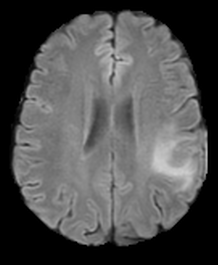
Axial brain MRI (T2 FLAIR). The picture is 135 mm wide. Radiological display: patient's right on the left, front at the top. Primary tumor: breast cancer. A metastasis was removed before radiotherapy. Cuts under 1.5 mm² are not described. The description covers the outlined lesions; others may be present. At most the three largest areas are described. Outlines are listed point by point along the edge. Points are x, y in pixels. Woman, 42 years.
Bright signal of 43 × 32 mm, edema or treatment change, lies around the site of surgery in the left cerebral hemisphere. Extent of the bright signal: outline (167, 124) (175, 124) (177, 132) (180, 135) (193, 137) (193, 140) (187, 140) (183, 143) (168, 143) (159, 152) (159, 155) (167, 167) (185, 167) (192, 161) (196, 162) (197, 173) (193, 185) (184, 192) (173, 191) (167, 181) (152, 174) (148, 169) (148, 153) (151, 144) (157, 133).